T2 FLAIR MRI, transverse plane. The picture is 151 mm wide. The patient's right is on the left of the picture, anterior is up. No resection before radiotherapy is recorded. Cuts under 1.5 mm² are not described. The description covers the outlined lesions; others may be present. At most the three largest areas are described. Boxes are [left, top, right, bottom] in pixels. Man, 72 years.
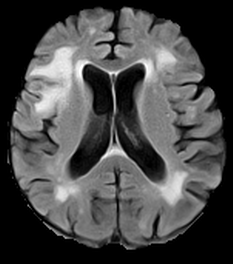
Bright signal of 18 × 10 mm, edema or treatment change, borders a 12 × 9 mm lesion in the right frontal lobe. Extent of the bright signal: box [35, 87, 58, 113].